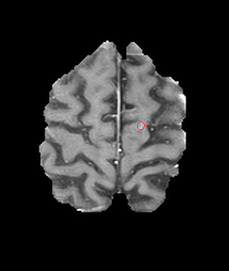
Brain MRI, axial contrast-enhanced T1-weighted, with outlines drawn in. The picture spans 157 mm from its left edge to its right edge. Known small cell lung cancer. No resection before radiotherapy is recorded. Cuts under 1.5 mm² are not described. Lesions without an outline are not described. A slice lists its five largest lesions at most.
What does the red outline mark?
There is a lesion in the left frontal lobe, measuring 5 × 5 mm. Its enhancement is faint at this level.